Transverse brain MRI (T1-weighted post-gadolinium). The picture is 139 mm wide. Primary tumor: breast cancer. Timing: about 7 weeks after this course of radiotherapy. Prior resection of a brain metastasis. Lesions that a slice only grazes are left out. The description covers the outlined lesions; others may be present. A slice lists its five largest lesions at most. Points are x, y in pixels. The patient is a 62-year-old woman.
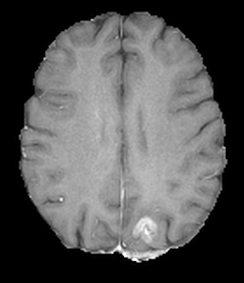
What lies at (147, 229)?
In the left parieto-occipital region there is enhancing tissue at the site of surgery, 22 × 20 mm. Its center does not enhance.
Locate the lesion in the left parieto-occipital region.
(147, 229).